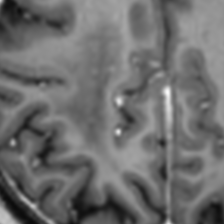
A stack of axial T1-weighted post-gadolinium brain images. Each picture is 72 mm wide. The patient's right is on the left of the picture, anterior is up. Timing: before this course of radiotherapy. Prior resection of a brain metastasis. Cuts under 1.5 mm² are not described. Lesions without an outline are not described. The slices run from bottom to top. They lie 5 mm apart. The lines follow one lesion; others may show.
Slice 1: the lesion has no outline here.
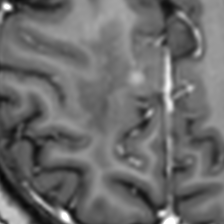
Slice 2: 7 × 7 mm.
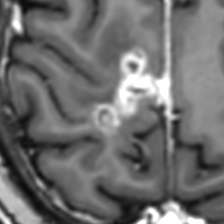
Slice 3: 28 mm long and up to 11 mm thick.
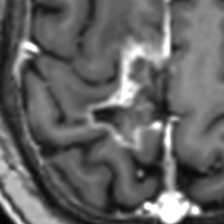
Slice 4: 36 mm long and up to 7 mm thick.
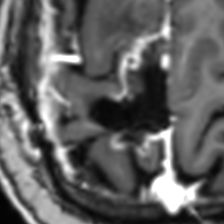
Slice 5: 40 mm from end to end in three parts.
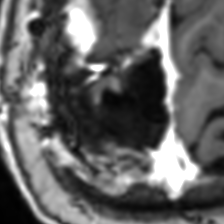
Slice 6: 10 × 6 mm.
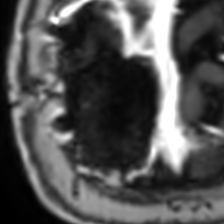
Slice 7: the lesion has no outline here.
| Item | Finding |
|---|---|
| Lesion | enhancing tissue at the site of surgery over the right frontoparietal region |
| Size | 40 mm in the axial plane and 25 mm in height, 3.9 mL |